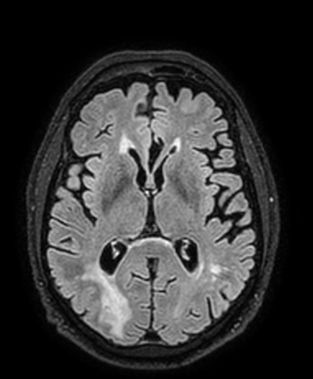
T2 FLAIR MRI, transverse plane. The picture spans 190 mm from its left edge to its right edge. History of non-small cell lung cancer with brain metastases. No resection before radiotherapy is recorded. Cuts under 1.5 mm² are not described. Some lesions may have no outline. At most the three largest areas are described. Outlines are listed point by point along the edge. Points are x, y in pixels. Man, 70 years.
Findings: A lesion of 17 × 9 mm in the right parieto-occipital region has surrounding bright signal, in keeping with edema, over 40 × 21 mm. Extent of the bright signal: outline (105, 275) (111, 278) (112, 283) (115, 285) (118, 291) (126, 297) (128, 305) (131, 309) (131, 319) (126, 323) (123, 329) (123, 336) (121, 338) (111, 333) (111, 326) (109, 324) (98, 321) (100, 314) (111, 312) (111, 302) (101, 302) (103, 289) (99, 283) (93, 281).
Impression: Perilesional edema or treatment change.